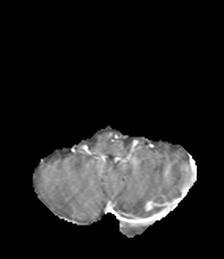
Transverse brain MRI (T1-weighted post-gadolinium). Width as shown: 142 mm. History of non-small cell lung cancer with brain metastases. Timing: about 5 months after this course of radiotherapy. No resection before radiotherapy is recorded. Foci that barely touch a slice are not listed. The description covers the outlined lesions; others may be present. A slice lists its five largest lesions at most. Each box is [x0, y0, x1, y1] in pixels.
- There is a metastasis in the left cerebellar hemisphere, measuring 9 × 7 mm. Position: box [143, 200, 154, 213].